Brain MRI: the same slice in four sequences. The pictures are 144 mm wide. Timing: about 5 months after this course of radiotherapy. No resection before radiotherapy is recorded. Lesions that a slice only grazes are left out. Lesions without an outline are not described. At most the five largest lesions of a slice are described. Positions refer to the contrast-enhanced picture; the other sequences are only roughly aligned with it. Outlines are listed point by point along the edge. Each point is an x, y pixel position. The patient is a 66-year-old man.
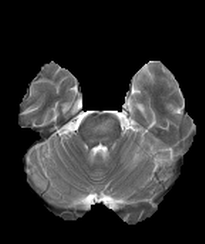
T2-weighted image.
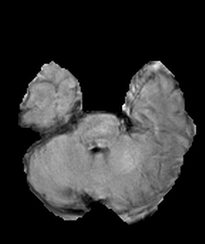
FLAIR image.
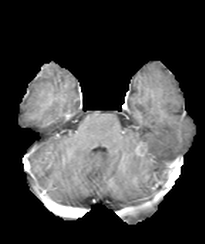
Post-contrast T1-weighted image.
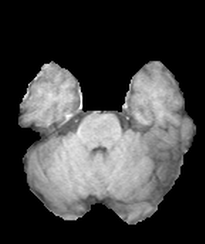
Unenhanced T1-weighted image.
{"lesion 1": "poorly enhancing lesion in the left posterior fossa, 13 × 11 mm; outline 140,140 148,143 148,154 135,156 135,145", "lesion 2": "lesion in the left cerebellar hemisphere, 6 × 6 mm, faint, no edema outlined; outline 146,169 152,173 148,179 142,175"}